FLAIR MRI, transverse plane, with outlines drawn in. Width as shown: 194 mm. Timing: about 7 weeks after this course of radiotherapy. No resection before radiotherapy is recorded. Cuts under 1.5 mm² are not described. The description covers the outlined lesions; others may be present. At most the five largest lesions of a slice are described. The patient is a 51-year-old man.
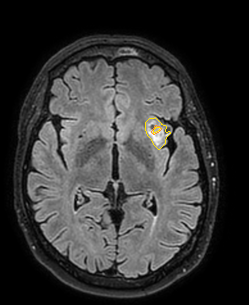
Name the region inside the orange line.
A metastasis, 8 × 5 mm, lies in the left subinsular region.
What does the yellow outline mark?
FLAIR-bright signal (edema or treatment change), covering 2.4 cm² of this slice.